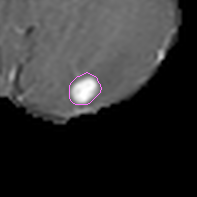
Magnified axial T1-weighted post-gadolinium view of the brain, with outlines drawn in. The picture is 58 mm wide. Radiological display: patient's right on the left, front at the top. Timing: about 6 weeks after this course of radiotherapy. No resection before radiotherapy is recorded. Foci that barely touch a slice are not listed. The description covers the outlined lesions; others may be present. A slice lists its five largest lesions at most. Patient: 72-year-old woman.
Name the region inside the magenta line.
In the left cerebellar hemisphere there is an enhancing nodule, 10 × 8 mm.